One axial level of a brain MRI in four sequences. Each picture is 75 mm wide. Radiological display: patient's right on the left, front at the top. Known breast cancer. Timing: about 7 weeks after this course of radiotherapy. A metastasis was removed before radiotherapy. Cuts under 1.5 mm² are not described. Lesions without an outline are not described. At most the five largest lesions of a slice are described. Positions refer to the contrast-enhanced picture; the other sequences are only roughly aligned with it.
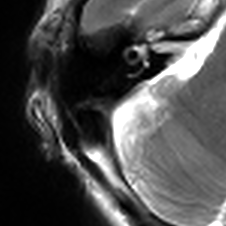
T2-weighted image.
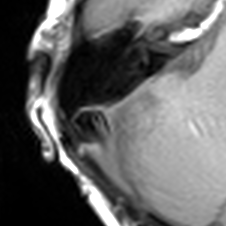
Unenhanced T1-weighted image.
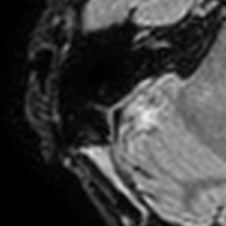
FLAIR image.
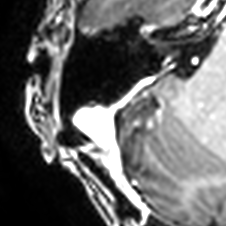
Post-contrast T1-weighted image.
Findings: In the right cerebellar hemisphere there is enhancing tissue at the site of surgery, 11 × 4 mm. T2/FLAIR-bright signal of 7 × 3 mm, in keeping with edema, is outlined beside it.
Impression: Enhancing tissue at the operated site in the right cerebellar hemisphere.